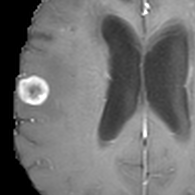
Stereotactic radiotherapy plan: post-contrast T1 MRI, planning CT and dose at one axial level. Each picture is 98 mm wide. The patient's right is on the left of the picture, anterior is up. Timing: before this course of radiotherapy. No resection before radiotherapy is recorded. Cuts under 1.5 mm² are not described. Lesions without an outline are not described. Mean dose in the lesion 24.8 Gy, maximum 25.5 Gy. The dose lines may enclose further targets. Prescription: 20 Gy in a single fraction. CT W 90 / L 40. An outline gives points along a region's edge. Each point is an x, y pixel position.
In the right frontoparietal region there is an enhancing metastasis, 18 × 16 mm. Its center does not enhance, in keeping with necrosis. Location in the picture: outline (28, 75) (39, 75) (49, 83) (49, 99) (43, 105) (22, 103) (15, 96) (15, 84).
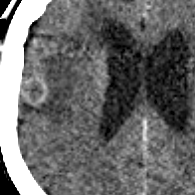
Planning CT at the same level.
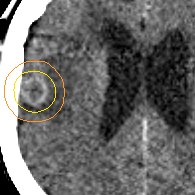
CT with isodose lines: the yellow line is the prescription dose and the orange line half of it.
Findings: On this slice all or nearly all of the lesion lies inside the prescription line. The prescription dose covers 100% of the lesion's volume. The half-dose line encloses 31 × 31 mm on this slice.